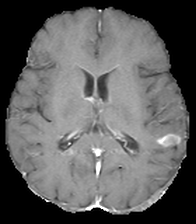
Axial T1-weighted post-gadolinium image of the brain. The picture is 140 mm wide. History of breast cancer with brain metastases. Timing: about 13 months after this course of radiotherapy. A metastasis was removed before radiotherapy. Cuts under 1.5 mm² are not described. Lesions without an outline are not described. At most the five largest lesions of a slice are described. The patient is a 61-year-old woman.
In the left temporoparietal region there is enhancing tissue at the site of surgery, 19 × 11 mm.